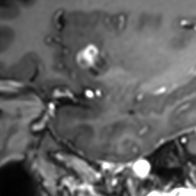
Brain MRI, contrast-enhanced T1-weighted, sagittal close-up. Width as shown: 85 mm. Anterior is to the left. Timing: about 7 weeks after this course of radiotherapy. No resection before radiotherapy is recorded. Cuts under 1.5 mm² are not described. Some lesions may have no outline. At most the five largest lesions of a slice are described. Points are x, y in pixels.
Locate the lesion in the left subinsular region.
(88, 54).
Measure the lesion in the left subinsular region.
About 12 × 10 mm.
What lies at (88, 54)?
An enhancing metastasis in the left subinsular region measures 12 × 10 mm.